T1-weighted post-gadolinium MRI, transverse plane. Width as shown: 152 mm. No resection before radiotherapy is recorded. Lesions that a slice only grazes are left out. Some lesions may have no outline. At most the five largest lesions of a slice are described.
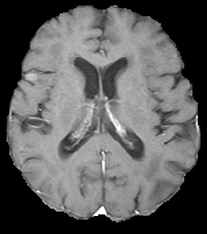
- In the right frontal lobe there is an enhancing lesion, 9 × 7 mm.